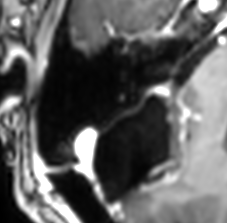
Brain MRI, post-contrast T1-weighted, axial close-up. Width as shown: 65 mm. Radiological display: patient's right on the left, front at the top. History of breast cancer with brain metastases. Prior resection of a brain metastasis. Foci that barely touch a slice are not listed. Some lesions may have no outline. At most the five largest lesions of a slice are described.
{"lesion 1": "enhancing tissue at the site of surgery over the right cerebellar hemisphere, 28 mm from end to end in two parts"}